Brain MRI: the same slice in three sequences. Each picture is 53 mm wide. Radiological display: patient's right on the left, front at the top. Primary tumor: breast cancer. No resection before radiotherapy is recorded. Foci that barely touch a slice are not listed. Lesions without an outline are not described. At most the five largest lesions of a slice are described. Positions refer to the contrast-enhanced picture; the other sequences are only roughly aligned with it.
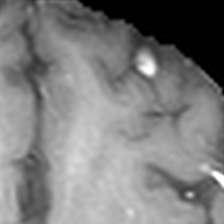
Contrast-enhanced T1-weighted image.
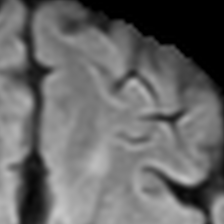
FLAIR image.
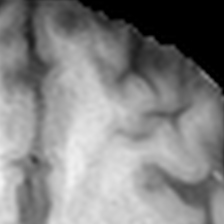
Pre-contrast T1-weighted image.
An enhancing metastasis, 8 × 6 mm, lies at the surface of the left frontal lobe. There is no edema around it at this level.